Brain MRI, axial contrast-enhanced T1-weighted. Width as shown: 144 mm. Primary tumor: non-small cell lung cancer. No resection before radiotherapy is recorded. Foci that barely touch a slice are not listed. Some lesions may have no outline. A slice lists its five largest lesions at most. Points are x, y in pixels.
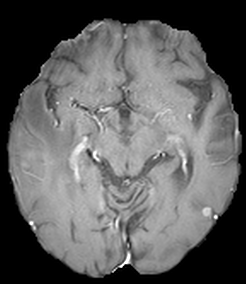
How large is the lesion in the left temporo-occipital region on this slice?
About 6 × 6 mm.
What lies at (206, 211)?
A metastasis in the left temporo-occipital region measures 6 × 6 mm.
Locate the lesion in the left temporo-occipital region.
(206, 211).